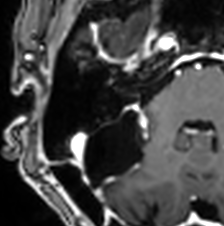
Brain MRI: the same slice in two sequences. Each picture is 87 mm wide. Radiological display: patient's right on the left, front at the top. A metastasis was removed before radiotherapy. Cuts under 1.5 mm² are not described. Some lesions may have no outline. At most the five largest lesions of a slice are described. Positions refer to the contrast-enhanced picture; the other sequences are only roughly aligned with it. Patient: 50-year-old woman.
Contrast-enhanced T1-weighted image.
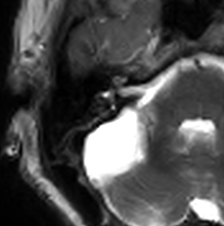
T2-weighted image.
Enhancing tissue at the operated site, 5 mm, lies over the right cerebellar hemisphere. There is enhancing tissue at the operated site in the right cerebellar hemisphere, measuring 3 mm. There is enhancing tissue at the site of surgery over the right cerebellar hemisphere, measuring 14 mm long and up to 5 mm thick. Bright T2/FLAIR signal (edema or treatment change) of 13 × 6 mm is outlined beside it.